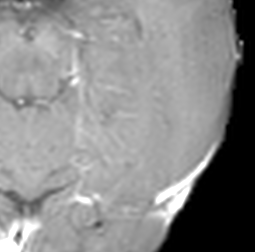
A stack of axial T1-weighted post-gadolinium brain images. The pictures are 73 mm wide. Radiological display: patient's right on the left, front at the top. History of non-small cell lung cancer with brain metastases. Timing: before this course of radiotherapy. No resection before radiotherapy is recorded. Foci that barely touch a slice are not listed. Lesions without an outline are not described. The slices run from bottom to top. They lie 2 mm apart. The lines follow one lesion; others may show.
Slice 1: the lesion has no outline here.
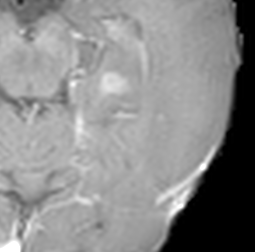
Slice 2: 8 × 7 mm.
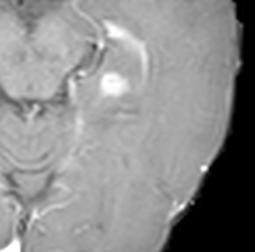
Slice 3: 10 × 9 mm.
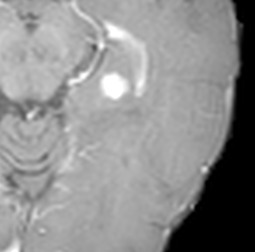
Slice 4: 9 × 8 mm.
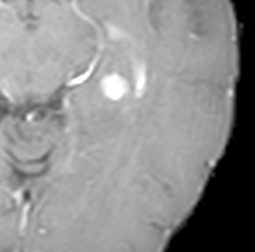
Slice 5: 10 × 8 mm.
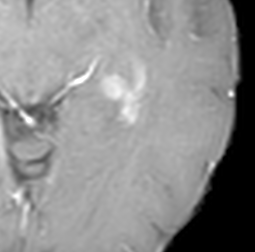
Slice 6: 9 × 8 mm.
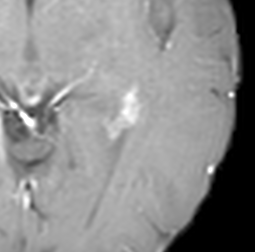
Slice 7: the lesion has no outline here.
There is an enhancing lesion in the left temporal lobe. Overall size: 10 × 9 mm axially, 11 mm craniocaudally; volume 0.57 mL.